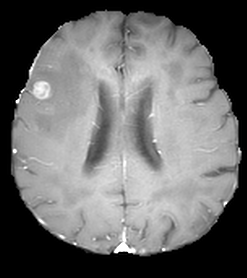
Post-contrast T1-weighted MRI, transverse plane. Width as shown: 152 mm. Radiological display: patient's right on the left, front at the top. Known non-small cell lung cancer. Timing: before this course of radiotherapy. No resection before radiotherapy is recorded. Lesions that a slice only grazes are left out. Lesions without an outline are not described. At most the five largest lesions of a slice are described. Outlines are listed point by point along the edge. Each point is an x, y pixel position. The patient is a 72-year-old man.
An enhancing metastasis in the right frontal lobe measures 14 × 14 mm. In the picture: outline 37,81 52,83 53,94 49,100 42,101 33,95 32,90.